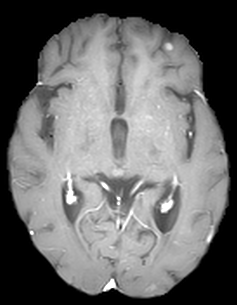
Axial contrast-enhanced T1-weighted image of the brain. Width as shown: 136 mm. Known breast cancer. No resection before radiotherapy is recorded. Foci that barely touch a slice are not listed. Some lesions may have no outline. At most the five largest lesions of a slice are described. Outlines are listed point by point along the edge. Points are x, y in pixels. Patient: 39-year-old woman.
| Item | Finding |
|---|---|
| Lesion 1 | enhancing metastasis at the surface of the left frontal lobe, 7 × 5 mm; outline 165,43 173,43 175,48 173,50 165,50 163,48 |